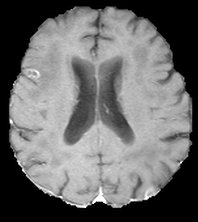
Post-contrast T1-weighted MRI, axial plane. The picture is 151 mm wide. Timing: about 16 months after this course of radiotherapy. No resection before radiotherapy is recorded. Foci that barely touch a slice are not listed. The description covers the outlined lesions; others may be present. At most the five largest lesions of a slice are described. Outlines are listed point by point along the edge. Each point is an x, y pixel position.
Findings: In the right frontal lobe there is a lesion, 14 × 9 mm. In the picture: outline 26,68 39,70 39,72 42,77 41,78 29,78 27,77 25,75 25,69.
Impression: Faint lesion in the right frontal lobe.